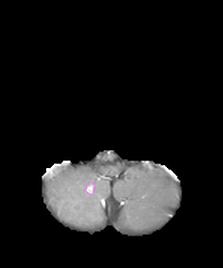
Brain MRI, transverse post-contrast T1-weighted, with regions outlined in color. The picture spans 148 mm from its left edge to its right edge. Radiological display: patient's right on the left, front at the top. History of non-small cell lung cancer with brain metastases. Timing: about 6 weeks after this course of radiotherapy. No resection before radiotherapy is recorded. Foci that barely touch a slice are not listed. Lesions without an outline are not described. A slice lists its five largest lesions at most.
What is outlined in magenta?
In the right cerebellar hemisphere there is a metastasis, 8 × 6 mm.